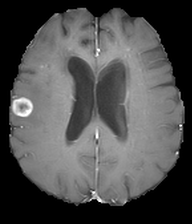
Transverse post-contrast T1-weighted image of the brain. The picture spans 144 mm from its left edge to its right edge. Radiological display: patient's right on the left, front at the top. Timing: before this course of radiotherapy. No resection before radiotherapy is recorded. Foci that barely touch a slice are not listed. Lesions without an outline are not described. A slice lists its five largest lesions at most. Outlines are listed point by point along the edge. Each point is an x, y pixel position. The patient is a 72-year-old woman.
An enhancing lesion in the right frontoparietal region measures 17 × 16 mm. Its center does not enhance, in keeping with necrosis. In the picture: outline 20,97 29,98 33,103 33,112 27,117 19,117 12,110 13,101.